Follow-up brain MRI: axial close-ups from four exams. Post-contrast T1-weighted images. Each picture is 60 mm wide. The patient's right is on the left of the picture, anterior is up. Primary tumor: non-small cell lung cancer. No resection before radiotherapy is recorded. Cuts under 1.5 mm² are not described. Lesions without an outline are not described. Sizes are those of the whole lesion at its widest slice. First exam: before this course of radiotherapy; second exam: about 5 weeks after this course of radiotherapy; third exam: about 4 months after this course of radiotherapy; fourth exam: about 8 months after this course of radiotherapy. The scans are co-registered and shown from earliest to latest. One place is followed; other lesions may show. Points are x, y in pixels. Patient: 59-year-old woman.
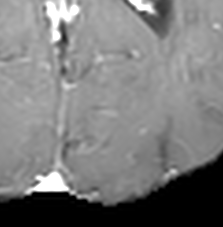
First exam: no lesion outlined at this place.
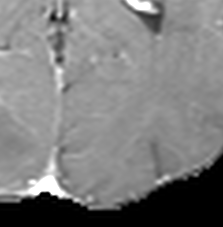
Second exam: no lesion outlined at this place.
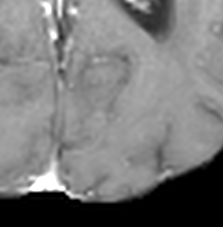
Third exam: no lesion outlined at this place.
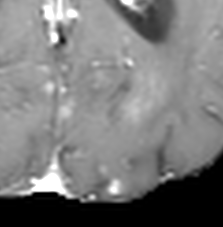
Fourth exam: 6 × 5 mm, 0.12 mL, (114, 186).
The images follow a lesion at the surface of the left occipital region. On the second exam, it has no outline yet. On the third exam, it has no outline yet. On the fourth exam, it is new, measuring 6 mm.